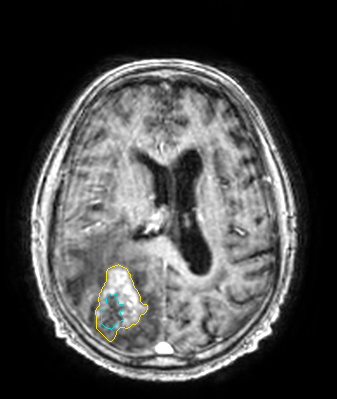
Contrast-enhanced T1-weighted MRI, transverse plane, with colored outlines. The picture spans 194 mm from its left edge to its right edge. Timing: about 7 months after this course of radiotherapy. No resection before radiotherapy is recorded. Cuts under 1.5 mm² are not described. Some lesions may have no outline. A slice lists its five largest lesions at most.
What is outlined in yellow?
In the right cerebral hemisphere there is a ring-enhancing metastasis, 44 × 29 mm. A necrotic, non-enhancing core lies within it.
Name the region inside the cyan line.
The necrotic core, 20 × 13 mm.